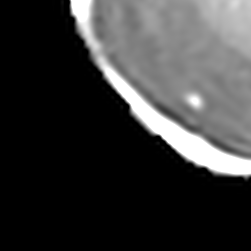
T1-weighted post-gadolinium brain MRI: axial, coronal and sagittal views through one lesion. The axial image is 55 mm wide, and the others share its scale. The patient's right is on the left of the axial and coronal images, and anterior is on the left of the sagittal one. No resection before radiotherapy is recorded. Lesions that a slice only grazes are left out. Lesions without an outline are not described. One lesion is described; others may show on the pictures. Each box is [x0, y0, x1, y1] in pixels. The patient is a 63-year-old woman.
Axial: 7 × 5 mm, box [180, 89, 208, 112].
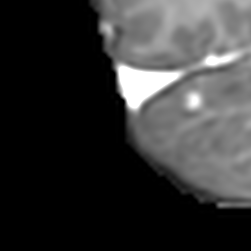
Coronal: 7 × 6 mm, box [182, 86, 206, 112].
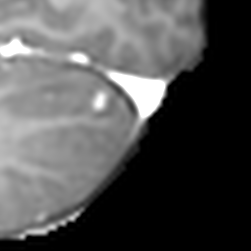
Sagittal: 5 × 5 mm, box [89, 89, 112, 112].
Findings: The images show a metastasis near the tentorium on the right. Overall size: 7 × 5 mm axially, 6 mm craniocaudally; volume 0.07 mL.